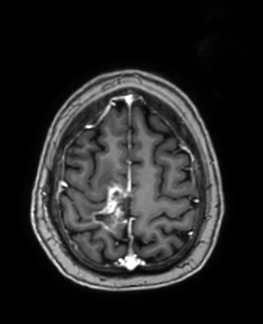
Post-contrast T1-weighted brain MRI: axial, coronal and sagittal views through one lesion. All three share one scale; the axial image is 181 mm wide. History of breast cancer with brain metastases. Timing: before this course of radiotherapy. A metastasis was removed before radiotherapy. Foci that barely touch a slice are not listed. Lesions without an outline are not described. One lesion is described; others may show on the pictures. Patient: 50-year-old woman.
Axial: 35 × 23 mm.
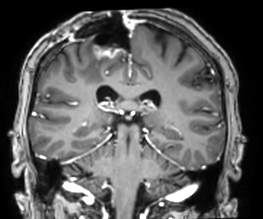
Coronal: 24 mm long and up to 7 mm thick.
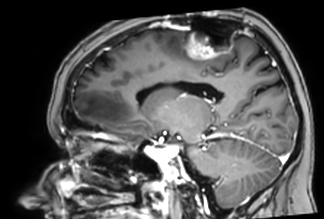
Sagittal: 35 mm from end to end in two parts.
Findings: The images show enhancing tissue at the operated site over the right frontoparietal region. It extends over 35 mm in the axial plane and 25 mm in height; volume 3.9 mL.